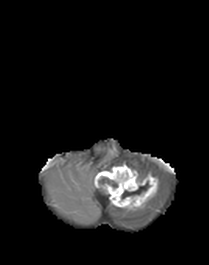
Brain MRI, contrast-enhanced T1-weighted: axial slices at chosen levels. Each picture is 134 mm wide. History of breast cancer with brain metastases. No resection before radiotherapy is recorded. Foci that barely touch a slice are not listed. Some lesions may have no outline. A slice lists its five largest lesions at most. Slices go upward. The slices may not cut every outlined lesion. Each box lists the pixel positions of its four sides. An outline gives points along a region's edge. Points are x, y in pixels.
Slice 1: Enhancing lesion in the left cerebellar hemisphere, 43 × 29 mm.
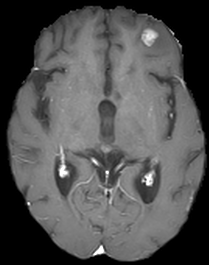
Slice 2: Enhancing lesion in the left frontal lobe, 13 × 12 mm.
Number of metastases: two; total tumor volume 23 mL. The largest by volume, 43 × 29 mm, is in the left cerebellar hemisphere. Supratentorial: one; infratentorial: one.